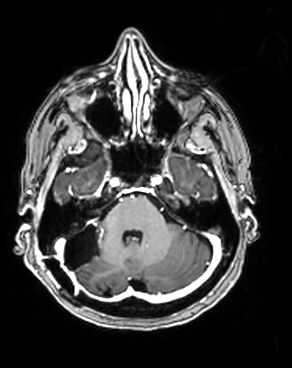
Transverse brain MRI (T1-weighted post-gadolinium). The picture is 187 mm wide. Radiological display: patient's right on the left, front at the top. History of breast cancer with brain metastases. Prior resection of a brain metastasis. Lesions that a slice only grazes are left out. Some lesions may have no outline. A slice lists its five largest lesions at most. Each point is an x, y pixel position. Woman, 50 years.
- Outlined tissue at the site of surgery, 12 mm long and up to 4 mm thick, lies over the right cerebellar hemisphere. It barely stands out from the surrounding brain here. In the picture: (101, 231).